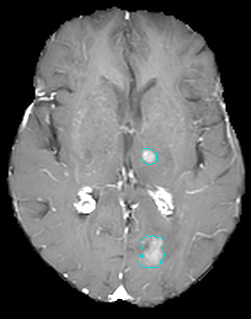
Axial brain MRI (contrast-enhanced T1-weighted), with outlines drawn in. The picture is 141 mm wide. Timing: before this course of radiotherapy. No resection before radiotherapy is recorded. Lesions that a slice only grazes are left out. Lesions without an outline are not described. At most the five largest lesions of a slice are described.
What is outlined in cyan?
An enhancing mass, 20 × 16 mm, lies in the left parieto-occipital region. There is a metastasis in the left deep gray matter, measuring 10 × 8 mm.